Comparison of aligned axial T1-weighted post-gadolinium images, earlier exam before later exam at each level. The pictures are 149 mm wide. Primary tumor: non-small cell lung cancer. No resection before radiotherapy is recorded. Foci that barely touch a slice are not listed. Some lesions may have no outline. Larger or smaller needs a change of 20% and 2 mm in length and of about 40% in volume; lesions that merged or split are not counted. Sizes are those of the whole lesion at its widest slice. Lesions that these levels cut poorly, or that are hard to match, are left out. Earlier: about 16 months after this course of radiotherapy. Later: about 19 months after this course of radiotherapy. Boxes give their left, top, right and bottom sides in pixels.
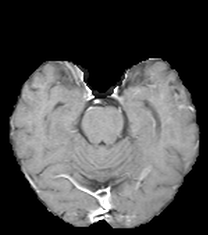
Level 1, earlier: lesion in the left occipital lobe, 5 mm, box left=125, top=220, right=131, bottom=225.
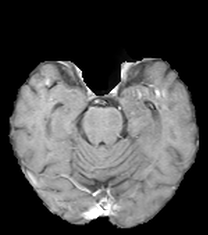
Level 1, later: the lesion in the left occipital lobe has a volume of 0.07 mL, previously 0.06 mL, box left=126, top=217, right=132, bottom=223.
Findings: Lesions described: one.